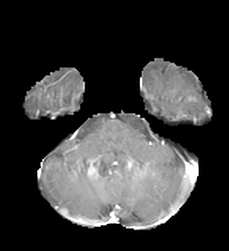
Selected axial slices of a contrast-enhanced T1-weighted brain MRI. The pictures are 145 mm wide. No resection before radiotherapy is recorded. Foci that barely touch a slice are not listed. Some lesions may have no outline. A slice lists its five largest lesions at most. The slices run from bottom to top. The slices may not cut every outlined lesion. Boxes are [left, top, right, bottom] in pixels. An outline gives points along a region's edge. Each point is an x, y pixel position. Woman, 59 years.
Slice 1: Enhancing nodule at the surface of the right cerebellar hemisphere, 6 × 6 mm.
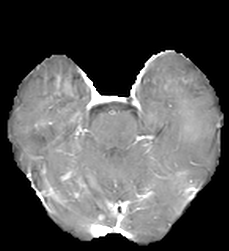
Slice 2: Metastasis near the tentorium on the right, 5 mm; enhancing lesion near the tentorium on the right, 6 × 6 mm; lesion in the left cerebral hemisphere, 10 × 6 mm, box [175, 170, 189, 180].
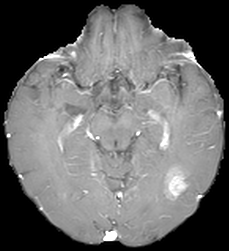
Slice 3: Enhancing lesion in the left cerebral hemisphere, 25 × 17 mm.
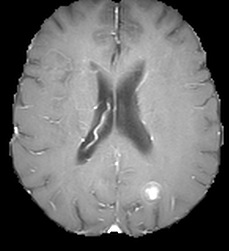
Slice 4: Metastatic lesion in the left parietal lobe, 16 × 15 mm.
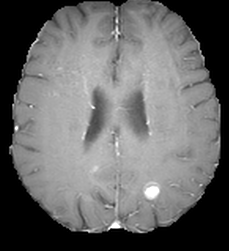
Slice 5: Faint lesion in the right parietal lobe, 5 × 4 mm, box [91, 165, 98, 172]; enhancing lesion in the left parietal lobe, 14 × 13 mm.
- The exam shows six outlined metastases, 6.9 mL in all.
- The largest by volume lies in the left cerebral hemisphere and measures 25 × 17 mm.